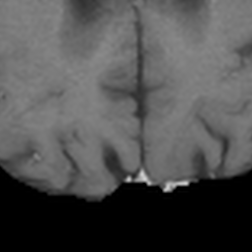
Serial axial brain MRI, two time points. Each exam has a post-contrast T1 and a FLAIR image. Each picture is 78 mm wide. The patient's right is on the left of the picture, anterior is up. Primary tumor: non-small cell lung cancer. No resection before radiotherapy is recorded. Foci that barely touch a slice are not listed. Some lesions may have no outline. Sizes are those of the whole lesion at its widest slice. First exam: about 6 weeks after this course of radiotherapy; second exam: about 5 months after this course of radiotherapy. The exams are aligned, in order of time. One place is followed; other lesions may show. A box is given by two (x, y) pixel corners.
First exam: no lesion outlined at this place.
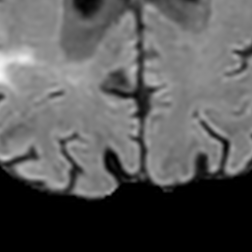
First exam, FLAIR image.
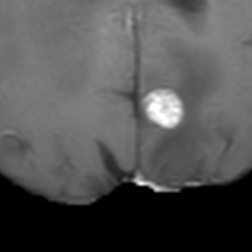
Second exam: 15 × 13 mm, 1.7 mL, box (140, 86)-(186, 131).
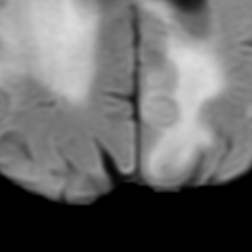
Second exam, FLAIR: edema 30 × 15 mm at this level, 7.0 mL in all.
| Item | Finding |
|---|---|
| Lesion | metastasis in the left parietal lobe |
| Second exam | is visible now (15 mm) and was not on the earlier exam |